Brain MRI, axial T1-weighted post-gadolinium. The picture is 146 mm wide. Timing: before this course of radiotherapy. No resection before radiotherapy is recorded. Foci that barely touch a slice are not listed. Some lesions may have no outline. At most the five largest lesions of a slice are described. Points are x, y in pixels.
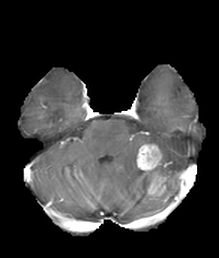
{"outlined lesions": 2, "lesion 1": "enhancing mass in the left cerebellar hemisphere, 23 × 19 mm; (149, 156)", "lesion 2": "enhancing metastasis in the left cerebellar hemisphere, 18 × 14 mm; (159, 186)"}